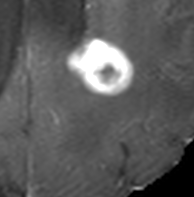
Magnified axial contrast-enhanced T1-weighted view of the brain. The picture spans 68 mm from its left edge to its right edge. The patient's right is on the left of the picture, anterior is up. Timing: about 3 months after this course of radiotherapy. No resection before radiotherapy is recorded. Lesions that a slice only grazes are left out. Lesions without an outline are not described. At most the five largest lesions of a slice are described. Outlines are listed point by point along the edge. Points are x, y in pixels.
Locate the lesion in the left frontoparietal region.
Outline 86,35 112,35 127,48 137,63 128,92 94,100 70,75 63,56.
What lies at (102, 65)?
An enhancing metastasis in the left frontoparietal region measures 26 × 23 mm.
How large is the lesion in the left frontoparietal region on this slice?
About 26 × 23 mm.